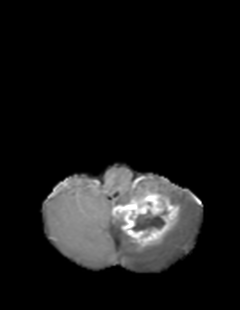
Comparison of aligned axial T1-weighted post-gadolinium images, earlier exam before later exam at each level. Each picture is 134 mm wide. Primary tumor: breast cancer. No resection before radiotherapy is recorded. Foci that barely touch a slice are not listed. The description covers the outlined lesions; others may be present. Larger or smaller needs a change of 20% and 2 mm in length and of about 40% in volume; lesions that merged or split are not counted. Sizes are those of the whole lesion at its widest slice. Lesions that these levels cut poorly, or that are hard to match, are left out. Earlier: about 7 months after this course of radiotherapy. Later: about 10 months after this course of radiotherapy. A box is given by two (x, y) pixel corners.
Level 1, earlier: lesion in the left cerebellar hemisphere, 41 mm, box (112, 187)-(180, 248).
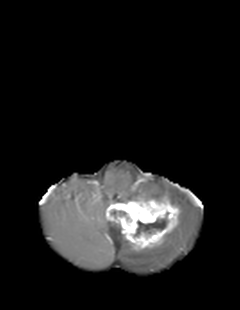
Level 1, later: the lesion in the left cerebellar hemisphere measures about the same, 41 mm, box (107, 195)-(180, 252).
Among the lesions described: one stable.